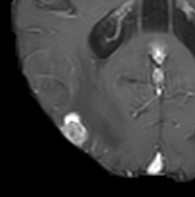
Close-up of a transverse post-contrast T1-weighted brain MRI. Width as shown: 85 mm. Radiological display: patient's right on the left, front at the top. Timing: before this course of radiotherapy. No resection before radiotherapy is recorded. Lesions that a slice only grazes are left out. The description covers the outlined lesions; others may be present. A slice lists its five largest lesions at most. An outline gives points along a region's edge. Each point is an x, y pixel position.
{"lesion 1": "enhancing metastasis in the right parieto-occipital region, 17 × 13 mm; outline (73, 109) (82, 113) (91, 136) (82, 147) (65, 138) (59, 129) (63, 117)"}